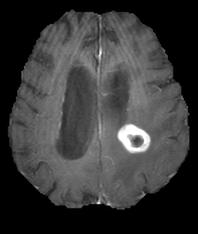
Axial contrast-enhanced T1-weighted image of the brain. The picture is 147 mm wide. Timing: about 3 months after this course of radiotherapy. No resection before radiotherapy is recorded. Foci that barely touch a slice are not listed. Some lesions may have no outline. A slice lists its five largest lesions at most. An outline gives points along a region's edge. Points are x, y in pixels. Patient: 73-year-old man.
{"lesion 1": "enhancing metastasis in the left frontoparietal region, 28 × 24 mm; outline 127,121 142,126 153,137 146,153 130,156 121,147 116,130"}